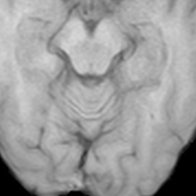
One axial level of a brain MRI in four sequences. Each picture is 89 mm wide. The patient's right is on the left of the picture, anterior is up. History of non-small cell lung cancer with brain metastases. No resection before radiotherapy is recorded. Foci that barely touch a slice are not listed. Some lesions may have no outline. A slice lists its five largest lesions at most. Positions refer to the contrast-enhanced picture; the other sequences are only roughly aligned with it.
Unenhanced T1-weighted image.
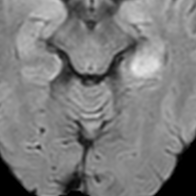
T2 FLAIR image.
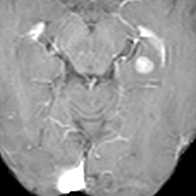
Contrast-enhanced T1-weighted image.
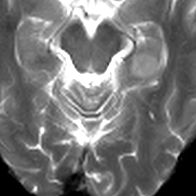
T2-weighted image.
- In the left cerebral hemisphere there is an enhancing lesion, 10 × 8 mm. T2/FLAIR-bright signal around it, in keeping with edema, spans 16 × 14 mm.